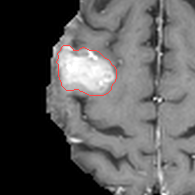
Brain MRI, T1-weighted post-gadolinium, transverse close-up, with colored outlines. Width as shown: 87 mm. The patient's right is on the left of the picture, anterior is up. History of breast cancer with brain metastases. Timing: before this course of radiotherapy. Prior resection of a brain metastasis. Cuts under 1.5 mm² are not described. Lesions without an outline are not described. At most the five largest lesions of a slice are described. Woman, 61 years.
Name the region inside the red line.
Enhancing tissue at the operated site, 29 × 22 mm, lies in the right frontoparietal region.